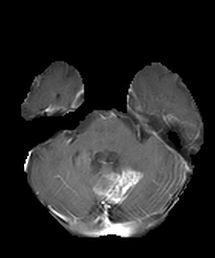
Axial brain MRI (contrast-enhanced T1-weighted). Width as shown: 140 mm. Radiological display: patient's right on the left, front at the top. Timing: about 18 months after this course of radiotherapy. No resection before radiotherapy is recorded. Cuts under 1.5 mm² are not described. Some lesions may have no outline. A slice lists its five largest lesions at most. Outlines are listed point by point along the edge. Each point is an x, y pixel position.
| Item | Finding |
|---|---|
| Lesion 1 | metastasis on both sides of the midline, 36 × 21 mm; outline 125,168 135,168 141,170 144,172 144,177 120,204 106,199 104,196 97,196 94,194 93,187 96,184 102,184 103,189 110,182 107,180 107,176 111,174 118,174 |